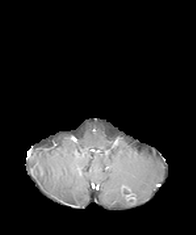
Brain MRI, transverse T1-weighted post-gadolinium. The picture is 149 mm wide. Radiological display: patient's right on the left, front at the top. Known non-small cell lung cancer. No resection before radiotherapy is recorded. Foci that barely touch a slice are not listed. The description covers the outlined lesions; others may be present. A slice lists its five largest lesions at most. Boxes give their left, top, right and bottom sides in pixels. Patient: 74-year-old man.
Findings: There is a poorly enhancing lesion in the left cerebellar hemisphere, measuring 18 × 11 mm. In the picture: box left=119, top=185, right=137, bottom=205.
Impression: Faint lesion in the left cerebellar hemisphere.